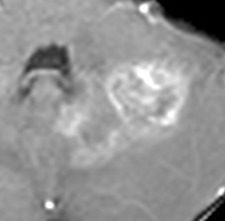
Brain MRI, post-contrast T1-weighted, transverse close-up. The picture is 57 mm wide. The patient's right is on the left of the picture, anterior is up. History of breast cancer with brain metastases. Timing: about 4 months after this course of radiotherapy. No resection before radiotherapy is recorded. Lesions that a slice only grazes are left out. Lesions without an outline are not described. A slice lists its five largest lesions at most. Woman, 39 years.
Findings: In the left cerebellar hemisphere there is a metastasis, 38 × 23 mm. It is partly non-enhancing, probably from necrosis.
Impression: Metastasis in the left cerebellar hemisphere.